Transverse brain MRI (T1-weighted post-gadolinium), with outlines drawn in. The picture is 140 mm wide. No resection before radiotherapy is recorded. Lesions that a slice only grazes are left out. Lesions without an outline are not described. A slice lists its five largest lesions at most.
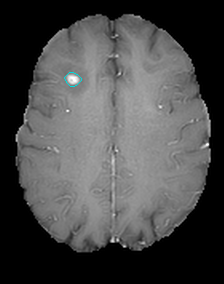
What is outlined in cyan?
In the right frontal lobe there is an enhancing lesion, 10 × 8 mm.